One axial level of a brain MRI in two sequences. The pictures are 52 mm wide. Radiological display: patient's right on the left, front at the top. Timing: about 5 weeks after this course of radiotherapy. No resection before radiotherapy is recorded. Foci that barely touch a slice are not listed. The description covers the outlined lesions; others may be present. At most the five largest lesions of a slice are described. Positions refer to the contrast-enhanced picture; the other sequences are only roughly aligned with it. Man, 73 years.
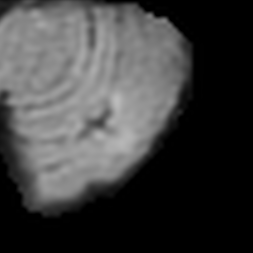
FLAIR image.
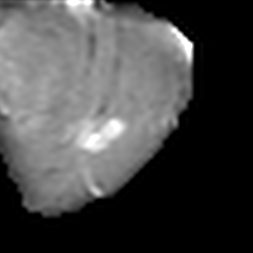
T1-weighted post-gadolinium image.
Findings: An enhancing lesion, 13 × 11 mm, lies in the left cerebellar hemisphere. T2/FLAIR-bright signal of 7 × 5 mm, in keeping with edema, is outlined beside it.
Impression: Enhancing metastasis in the left cerebellar hemisphere.